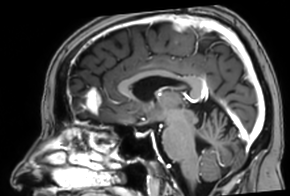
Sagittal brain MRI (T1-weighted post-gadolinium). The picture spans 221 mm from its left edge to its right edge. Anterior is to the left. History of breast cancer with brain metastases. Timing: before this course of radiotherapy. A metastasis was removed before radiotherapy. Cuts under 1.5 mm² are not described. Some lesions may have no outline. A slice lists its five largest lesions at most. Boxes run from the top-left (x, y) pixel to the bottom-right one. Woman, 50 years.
Findings: There is an enhancing lesion in the paramedian frontal region, measuring 19 × 13 mm. Location in the picture: box (85, 88) to (102, 113).
Impression: Enhancing lesion in the paramedian frontal region.